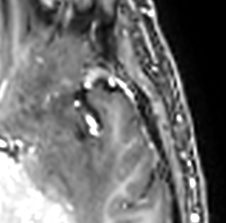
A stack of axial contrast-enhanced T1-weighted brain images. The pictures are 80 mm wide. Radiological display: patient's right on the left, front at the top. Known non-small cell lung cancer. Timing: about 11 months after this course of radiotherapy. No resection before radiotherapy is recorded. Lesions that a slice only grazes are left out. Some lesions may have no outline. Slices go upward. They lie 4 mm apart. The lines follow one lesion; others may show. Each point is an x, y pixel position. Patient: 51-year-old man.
Slice 1: the lesion has no outline here.
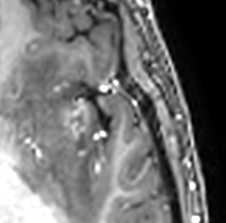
Slice 2: 15 × 14 mm, (78, 118).
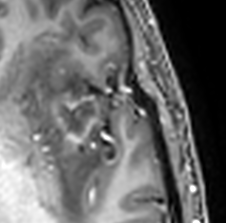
Slice 3: 21 × 18 mm, with a necrotic core, (78, 116).
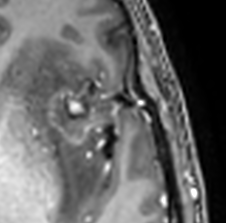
Slice 4: 23 × 22 mm, with a necrotic core, (75, 114).
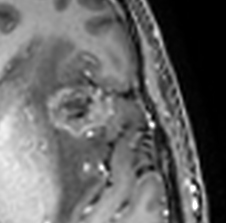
Slice 5: 23 × 19 mm, with a necrotic core, (80, 111).
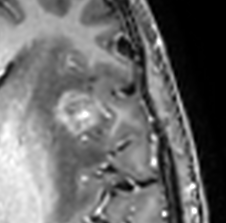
Slice 6: 18 × 16 mm, (75, 111).
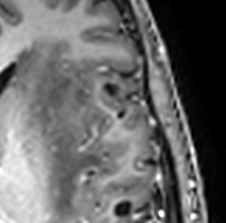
Slice 7: the lesion has no outline here.
- There is an enhancing lesion in the left cerebral hemisphere.
- Overall size: 23 × 22 mm axially, 22 mm craniocaudally; volume 5.1 mL.
- The non-enhancing core makes up 25% of its volume.